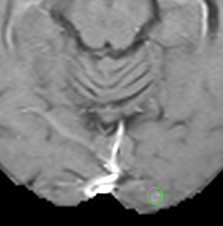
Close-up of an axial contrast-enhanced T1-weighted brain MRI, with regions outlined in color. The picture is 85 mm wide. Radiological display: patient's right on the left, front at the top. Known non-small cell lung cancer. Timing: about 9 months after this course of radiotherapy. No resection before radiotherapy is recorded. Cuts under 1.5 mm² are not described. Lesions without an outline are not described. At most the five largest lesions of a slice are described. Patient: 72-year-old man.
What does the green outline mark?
A faint lesion in the left occipital lobe measures 6 × 6 mm.